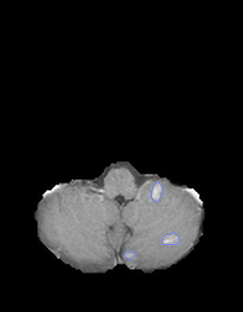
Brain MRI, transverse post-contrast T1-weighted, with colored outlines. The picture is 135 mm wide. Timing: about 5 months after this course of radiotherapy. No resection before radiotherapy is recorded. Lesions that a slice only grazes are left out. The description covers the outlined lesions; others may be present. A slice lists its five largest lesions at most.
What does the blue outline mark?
There is a poorly enhancing lesion in the cerebellum near the midline, measuring 6 × 5 mm. An enhancing lesion in the left cerebellar hemisphere measures 10 × 6 mm. There is a poorly enhancing lesion in the left cerebellar hemisphere, measuring 9 × 7 mm.